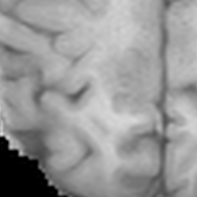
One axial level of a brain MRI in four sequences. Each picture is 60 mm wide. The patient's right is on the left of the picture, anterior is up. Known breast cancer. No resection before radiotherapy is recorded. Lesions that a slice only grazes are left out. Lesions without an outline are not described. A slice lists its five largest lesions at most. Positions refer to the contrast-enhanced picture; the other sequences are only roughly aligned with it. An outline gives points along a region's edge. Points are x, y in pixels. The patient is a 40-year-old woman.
Unenhanced T1-weighted image.
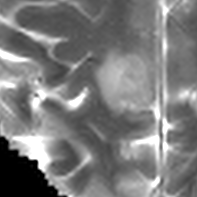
T2-weighted image.
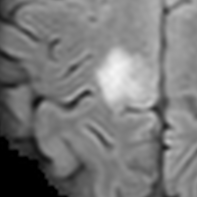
FLAIR image.
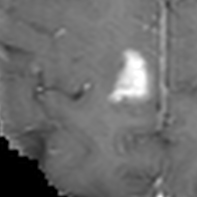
Contrast-enhanced T1-weighted image.
{"lesion 1": "metastatic lesion in the right frontoparietal region, 19 × 17 mm, edema 16 × 7 mm beside it; outline 126,45 141,51 158,75 150,102 139,108 103,100 106,82 116,67 116,53"}